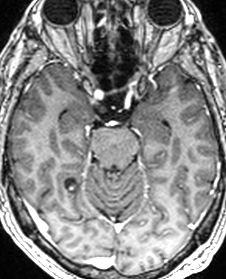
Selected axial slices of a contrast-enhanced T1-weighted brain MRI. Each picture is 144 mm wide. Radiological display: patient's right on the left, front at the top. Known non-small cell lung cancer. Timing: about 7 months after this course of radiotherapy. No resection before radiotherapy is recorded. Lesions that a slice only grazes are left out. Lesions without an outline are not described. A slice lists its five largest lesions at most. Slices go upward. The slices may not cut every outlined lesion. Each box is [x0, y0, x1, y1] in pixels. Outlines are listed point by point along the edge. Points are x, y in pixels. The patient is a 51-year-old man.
Slice 1: Enhancing metastasis near the tentorium on the right, 5 mm, (71, 188).
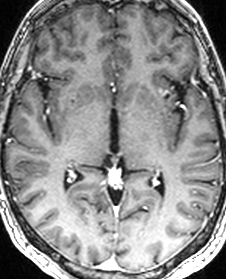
Slice 2: Metastatic lesion in the left subinsular region, 12 × 7 mm, (167, 94).
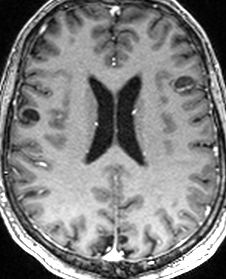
Slice 3: Largely non-enhancing lesion in the left frontal lobe, 14 × 10 mm, (183, 84).
{"metastases": "3, total 1.1 mL", "largest by volume": "14 × 10 mm in the left frontal lobe"}